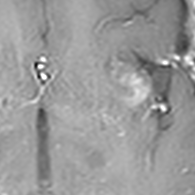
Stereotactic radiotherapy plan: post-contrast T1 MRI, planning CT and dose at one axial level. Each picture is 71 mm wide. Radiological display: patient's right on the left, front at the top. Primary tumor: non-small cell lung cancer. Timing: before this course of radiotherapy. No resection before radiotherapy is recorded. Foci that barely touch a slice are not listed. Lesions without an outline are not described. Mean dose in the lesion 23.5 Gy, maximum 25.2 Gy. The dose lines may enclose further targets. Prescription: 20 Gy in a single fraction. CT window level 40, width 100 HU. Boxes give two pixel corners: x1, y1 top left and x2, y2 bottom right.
There is a poorly enhancing lesion in the left subinsular region, measuring 20 × 12 mm. Location in the picture: box x1=108 y1=57 x2=150 y2=106.
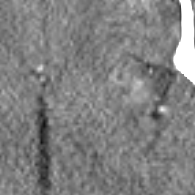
Planning CT at the same level.
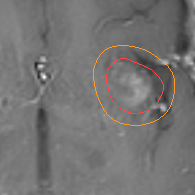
MRI with isodose lines: the red line is the prescription dose and the orange line half of it.
On this slice all or nearly all of the lesion lies inside the prescription line. The prescription dose covers 95% of the lesion's volume. The half-dose line encloses 32 × 28 mm on this slice.